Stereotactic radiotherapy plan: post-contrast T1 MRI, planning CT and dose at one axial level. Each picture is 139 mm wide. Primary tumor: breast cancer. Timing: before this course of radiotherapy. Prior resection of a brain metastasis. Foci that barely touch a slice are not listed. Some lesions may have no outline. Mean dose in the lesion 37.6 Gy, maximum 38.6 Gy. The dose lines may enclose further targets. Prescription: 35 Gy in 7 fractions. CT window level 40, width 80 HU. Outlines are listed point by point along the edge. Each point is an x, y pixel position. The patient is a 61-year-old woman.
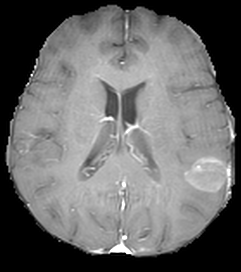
Outlined tissue at the operated site in the left parietal lobe measures 19 × 9 mm. Its enhancement is faint at this level. Location in the picture: outline 201,155 215,155 219,162 215,166 205,166 196,173 191,172 188,166.
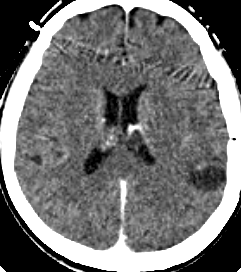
Planning CT at the same level.
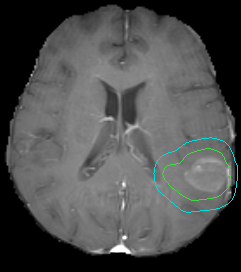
MRI with isodose lines: the green line is the prescription dose and the cyan line half of it.
On this slice all or nearly all of the lesion lies inside the prescription line. The prescription dose covers 100% of the lesion's volume.